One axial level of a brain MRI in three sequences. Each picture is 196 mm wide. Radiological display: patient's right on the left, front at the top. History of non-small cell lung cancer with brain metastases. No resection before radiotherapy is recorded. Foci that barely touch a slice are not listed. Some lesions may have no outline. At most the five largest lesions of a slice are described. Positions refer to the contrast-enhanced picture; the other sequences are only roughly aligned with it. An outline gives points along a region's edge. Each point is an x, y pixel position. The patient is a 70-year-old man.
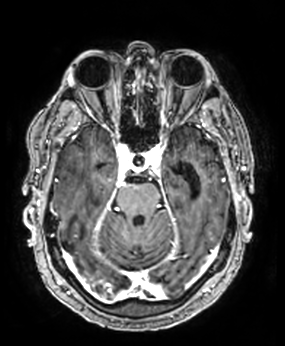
Contrast-enhanced T1-weighted image.
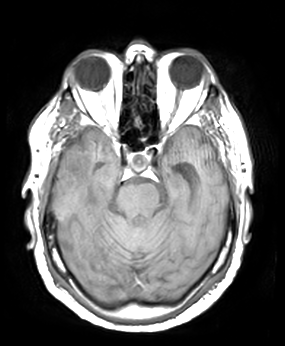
Pre-contrast T1-weighted image.
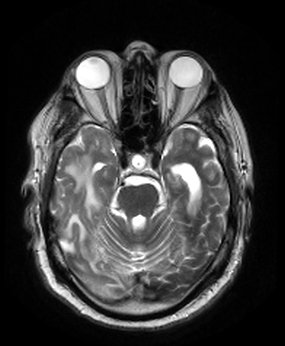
T2-weighted image.
{"outlined lesions": 2, "lesion 1": "ring-enhancing metastasis in the right cerebral hemisphere, 28 × 12 mm, partly non-enhancing; outline (86, 274) (96, 278) (99, 274) (100, 278) (105, 278) (110, 282) (114, 286) (113, 291) (116, 294) (115, 301) (104, 301) (97, 295) (83, 280) (82, 275) (87, 277) (88, 276)", "lesion 2": "lesion in the left temporal lobe, 8 × 5 mm, faint; outline (210, 231) (215, 235) (215, 240) (213, 242) (210, 242) (208, 240) (208, 233)"}